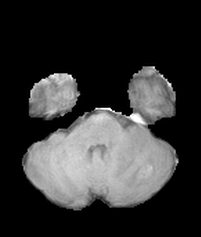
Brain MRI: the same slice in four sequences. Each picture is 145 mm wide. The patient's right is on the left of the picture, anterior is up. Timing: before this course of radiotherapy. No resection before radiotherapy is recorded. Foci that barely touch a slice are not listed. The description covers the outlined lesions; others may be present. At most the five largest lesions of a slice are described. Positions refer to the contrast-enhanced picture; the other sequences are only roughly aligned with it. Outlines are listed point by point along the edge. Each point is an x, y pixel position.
Unenhanced T1-weighted image.
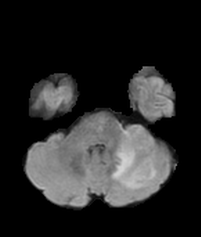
T2 FLAIR image.
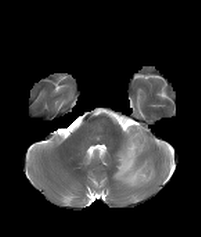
T2-weighted image.
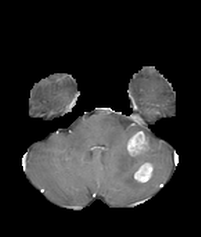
T1-weighted post-gadolinium image.
- Two lesions are outlined on this slice.
- An enhancing metastasis, 20 × 16 mm, lies in the left cerebellar hemisphere. Bright T2/FLAIR signal (edema or treatment change) of 25 × 13 mm is outlined beside it. In the picture: outline (138, 131) (144, 131) (148, 137) (148, 149) (140, 155) (131, 156) (126, 151) (126, 142).
- An enhancing lesion in the left cerebellar hemisphere measures 19 × 14 mm. T2/FLAIR-bright signal of 15 × 8 mm, in keeping with edema, is outlined beside it. In the picture: outline (145, 162) (152, 162) (154, 174) (149, 183) (138, 183) (133, 180) (133, 173) (137, 167).